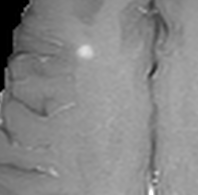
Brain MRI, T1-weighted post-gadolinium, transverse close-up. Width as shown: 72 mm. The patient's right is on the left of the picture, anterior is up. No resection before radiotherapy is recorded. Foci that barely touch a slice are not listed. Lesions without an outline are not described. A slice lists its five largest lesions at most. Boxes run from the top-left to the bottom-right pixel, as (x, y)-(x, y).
In the right frontal lobe there is an enhancing metastasis, 7 × 7 mm. Location in the picture: box (76, 43)-(95, 62).